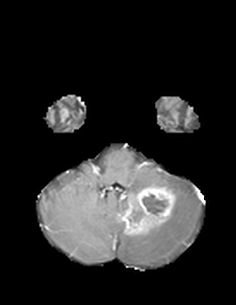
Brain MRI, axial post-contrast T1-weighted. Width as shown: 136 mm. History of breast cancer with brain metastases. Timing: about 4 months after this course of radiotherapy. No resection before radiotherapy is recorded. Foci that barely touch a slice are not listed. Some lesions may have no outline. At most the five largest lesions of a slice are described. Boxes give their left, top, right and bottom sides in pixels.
In the left cerebellar hemisphere there is a metastasis, 38 × 29 mm. It is partly non-enhancing, probably from necrosis. Position: box left=115, top=181, right=177, bottom=237.